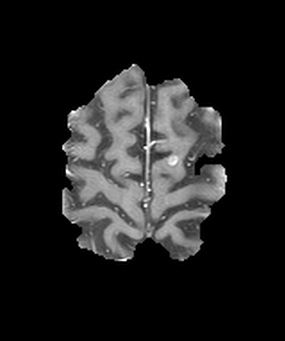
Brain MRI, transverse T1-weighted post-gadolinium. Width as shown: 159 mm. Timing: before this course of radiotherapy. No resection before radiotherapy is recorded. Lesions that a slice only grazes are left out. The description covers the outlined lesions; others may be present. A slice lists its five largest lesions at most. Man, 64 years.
An enhancing metastasis, 8 × 7 mm, lies in the left frontal lobe.